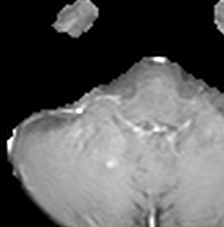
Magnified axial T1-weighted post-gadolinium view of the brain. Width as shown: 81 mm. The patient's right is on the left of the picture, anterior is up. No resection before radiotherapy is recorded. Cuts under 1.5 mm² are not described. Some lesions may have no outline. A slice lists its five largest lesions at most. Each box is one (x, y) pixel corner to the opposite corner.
- There is a faint lesion in the right cerebellar hemisphere, measuring 5 mm. In the picture: box (107, 156) to (120, 168).